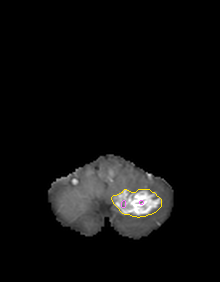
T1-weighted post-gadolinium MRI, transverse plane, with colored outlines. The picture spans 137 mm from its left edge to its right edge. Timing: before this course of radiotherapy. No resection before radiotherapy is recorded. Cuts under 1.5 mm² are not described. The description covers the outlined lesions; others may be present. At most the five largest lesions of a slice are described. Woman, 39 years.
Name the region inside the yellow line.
An enhancing lesion, 31 × 18 mm, lies in the left cerebellar hemisphere. It is partly non-enhancing, probably from necrosis.
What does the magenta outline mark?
The necrotic core, 4 mm.